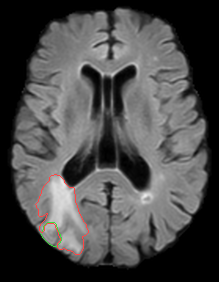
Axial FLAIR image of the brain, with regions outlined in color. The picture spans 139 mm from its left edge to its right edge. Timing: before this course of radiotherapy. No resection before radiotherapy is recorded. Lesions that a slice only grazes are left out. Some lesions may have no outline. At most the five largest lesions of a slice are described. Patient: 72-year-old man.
Green: tumor; red: FLAIR-bright signal (edema or treatment change).
A lesion, 16 × 11 mm, lies in the right parieto-occipital region. Bright T2/FLAIR signal (edema or treatment change) of 53 × 30 mm surrounds it.